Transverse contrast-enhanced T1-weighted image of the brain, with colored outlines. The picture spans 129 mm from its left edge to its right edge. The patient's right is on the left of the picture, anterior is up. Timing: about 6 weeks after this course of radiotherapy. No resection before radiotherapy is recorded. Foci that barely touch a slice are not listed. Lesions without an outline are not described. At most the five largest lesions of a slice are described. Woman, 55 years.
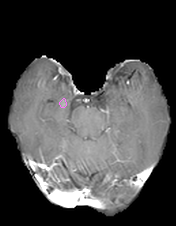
Magenta: tumor.
Findings: In the right temporal lobe there is a poorly enhancing lesion, 6 × 5 mm.